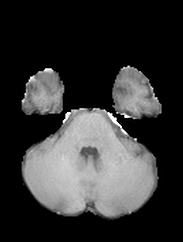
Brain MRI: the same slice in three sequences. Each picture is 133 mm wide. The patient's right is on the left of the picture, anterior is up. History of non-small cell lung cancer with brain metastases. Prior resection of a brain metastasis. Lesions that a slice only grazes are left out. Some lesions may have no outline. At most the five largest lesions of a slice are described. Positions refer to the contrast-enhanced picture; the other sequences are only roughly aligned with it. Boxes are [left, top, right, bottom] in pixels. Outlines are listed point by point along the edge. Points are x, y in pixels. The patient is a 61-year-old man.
Pre-contrast T1-weighted image.
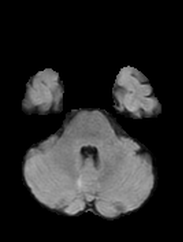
FLAIR image.
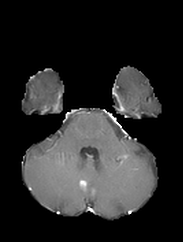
T1-weighted post-gadolinium image.
There is an enhancing nodule in the right medial cerebellum, measuring 9 × 6 mm. Edema of 8 × 3 mm is outlined next to it on this slice. Location in the picture: outline 81,179 85,180 88,183 86,190 82,190 82,188 79,184 79,181. In the cerebellum near the midline there is a poorly enhancing lesion, 5 mm. There is no edema around it at this level. Position: box [92, 188, 96, 194].